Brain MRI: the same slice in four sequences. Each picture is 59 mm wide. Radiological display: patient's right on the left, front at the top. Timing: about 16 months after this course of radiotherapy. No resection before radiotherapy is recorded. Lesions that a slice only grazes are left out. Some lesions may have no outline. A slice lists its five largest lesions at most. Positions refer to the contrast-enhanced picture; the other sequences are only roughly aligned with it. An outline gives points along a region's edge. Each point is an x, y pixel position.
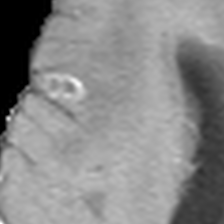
T1-weighted post-gadolinium image.
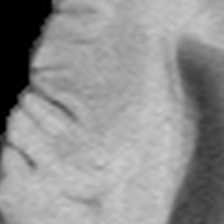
Pre-contrast T1-weighted image.
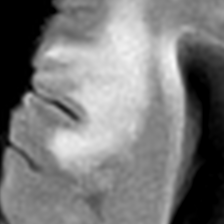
FLAIR image.
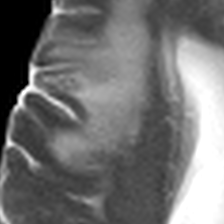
T2-weighted image.
Findings: There is a lesion in the right frontal lobe, measuring 14 × 8 mm. Bright T2/FLAIR signal (edema or treatment change) of 7 × 4 mm is outlined beside it. Position: outline 48,70 78,75 89,90 89,97 84,101 57,101 49,97 40,87 40,77.
Impression: Lesion in the right frontal lobe.